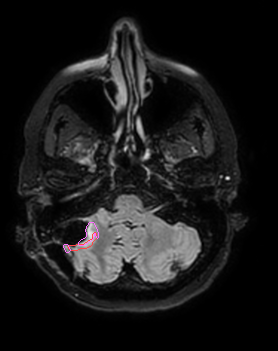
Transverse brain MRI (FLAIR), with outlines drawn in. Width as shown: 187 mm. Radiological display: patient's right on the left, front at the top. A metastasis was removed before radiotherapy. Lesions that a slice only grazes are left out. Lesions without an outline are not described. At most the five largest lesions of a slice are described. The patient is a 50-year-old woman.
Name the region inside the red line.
Outlined tumor tissue, 21 mm long and up to 4 mm thick, lies over the right cerebellar hemisphere.
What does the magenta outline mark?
Edema, covering 1.0 cm² of this slice.